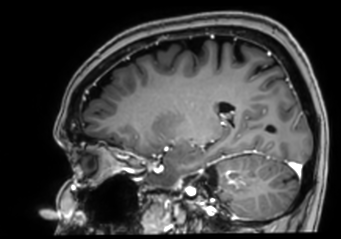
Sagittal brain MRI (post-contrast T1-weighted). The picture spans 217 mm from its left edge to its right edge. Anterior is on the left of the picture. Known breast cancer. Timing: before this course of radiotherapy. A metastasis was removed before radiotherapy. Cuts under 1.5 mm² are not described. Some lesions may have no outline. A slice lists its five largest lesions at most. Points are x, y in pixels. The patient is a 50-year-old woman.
{"lesion 1": "enhancing tissue at the site of surgery over the right cerebellar hemisphere, 20 mm from end to end in two parts; parts at (230, 181) and (248, 177)"}